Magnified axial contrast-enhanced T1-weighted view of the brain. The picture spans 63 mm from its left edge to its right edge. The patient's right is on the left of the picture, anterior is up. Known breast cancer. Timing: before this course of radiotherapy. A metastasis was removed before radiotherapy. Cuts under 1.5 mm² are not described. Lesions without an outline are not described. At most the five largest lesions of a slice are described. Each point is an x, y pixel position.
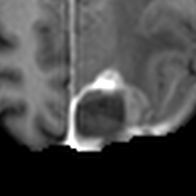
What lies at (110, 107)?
Enhancing tissue at the site of surgery, 30 × 26 mm, lies in the left parieto-occipital region. Its center does not enhance.
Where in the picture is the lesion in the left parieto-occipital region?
(110, 107).
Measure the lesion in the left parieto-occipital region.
About 30 × 26 mm.